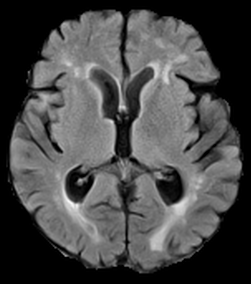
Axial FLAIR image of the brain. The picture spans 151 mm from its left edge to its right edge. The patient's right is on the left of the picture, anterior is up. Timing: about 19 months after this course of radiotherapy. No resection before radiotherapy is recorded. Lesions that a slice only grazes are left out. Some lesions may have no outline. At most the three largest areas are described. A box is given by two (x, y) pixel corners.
Findings: Edema of 14 × 9 mm surrounds a 6 × 6 mm lesion in the left parieto-occipital region. Extent of the bright signal: box (150, 232)-(164, 252).
Impression: Perilesional edema.